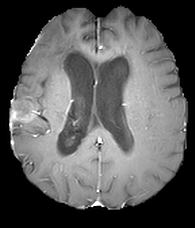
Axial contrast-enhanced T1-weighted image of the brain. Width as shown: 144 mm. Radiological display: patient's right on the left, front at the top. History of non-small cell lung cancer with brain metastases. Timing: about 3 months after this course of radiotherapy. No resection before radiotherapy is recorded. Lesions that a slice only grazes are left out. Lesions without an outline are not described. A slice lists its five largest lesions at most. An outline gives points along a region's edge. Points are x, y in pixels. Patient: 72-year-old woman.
There is a metastasis in the right frontoparietal region, measuring 24 × 20 mm. Its center does not enhance, in keeping with necrosis. In the picture: outline 24,96 36,98 41,107 41,114 31,123 20,123 12,119 12,104.